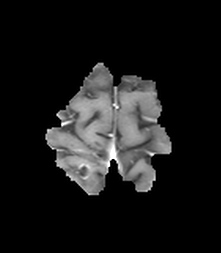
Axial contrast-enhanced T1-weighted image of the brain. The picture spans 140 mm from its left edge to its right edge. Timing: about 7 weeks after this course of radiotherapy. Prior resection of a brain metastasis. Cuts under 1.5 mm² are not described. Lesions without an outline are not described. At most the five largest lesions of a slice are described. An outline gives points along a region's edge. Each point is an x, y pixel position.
There is a faint lesion in the right frontoparietal region, measuring 12 × 11 mm. In the picture: outline 82,163 88,163 93,167 94,175 91,178 84,180 79,178 77,167.